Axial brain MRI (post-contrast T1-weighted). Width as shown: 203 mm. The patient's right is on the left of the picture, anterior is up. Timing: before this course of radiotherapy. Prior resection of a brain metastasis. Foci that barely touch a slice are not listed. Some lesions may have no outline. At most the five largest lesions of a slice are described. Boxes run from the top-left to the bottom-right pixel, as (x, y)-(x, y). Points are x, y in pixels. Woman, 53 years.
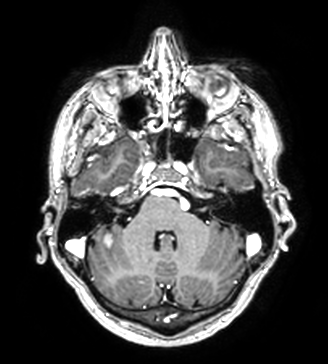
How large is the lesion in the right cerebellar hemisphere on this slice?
About 10 × 7 mm.
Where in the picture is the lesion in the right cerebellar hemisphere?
Box (103, 232)-(114, 248).